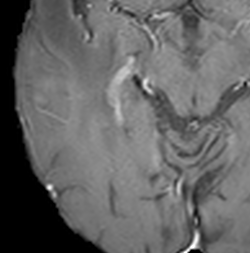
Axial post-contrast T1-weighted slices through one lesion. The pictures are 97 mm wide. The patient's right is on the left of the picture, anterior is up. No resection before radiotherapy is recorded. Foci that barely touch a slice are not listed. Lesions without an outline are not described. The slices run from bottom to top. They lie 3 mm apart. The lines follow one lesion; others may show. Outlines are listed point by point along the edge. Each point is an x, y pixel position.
Slice 1: the lesion has no outline here.
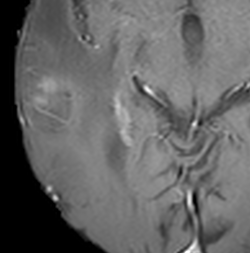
Slice 2: 10 × 9 mm, faint, outline 44,74 50,74 61,82 61,89 56,94 36,90 35,83.
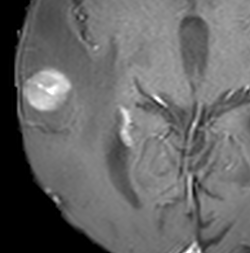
Slice 3: 20 × 18 mm, outline 38,69 58,69 72,82 69,99 52,113 38,112 22,95 22,83.
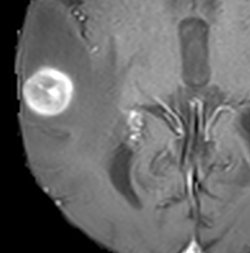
Slice 4: 23 × 21 mm, with a necrotic core, outline 39,65 69,71 80,87 74,107 55,119 33,116 21,101 21,86.
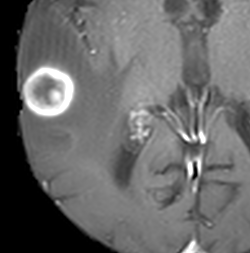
Slice 5: 23 × 22 mm, with a necrotic core, outline 44,60 65,64 78,78 75,104 57,119 36,116 21,98 24,77.
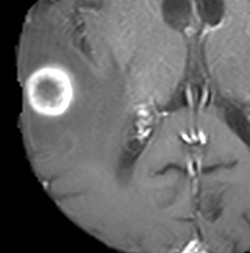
Slice 6: 22 × 21 mm, with a necrotic core, outline 49,62 65,66 80,82 71,110 57,119 42,119 26,105 24,82.
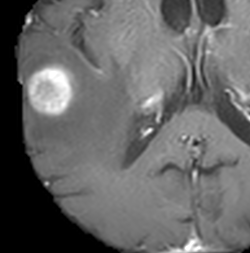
Slice 7: 22 × 20 mm, with a necrotic core, outline 44,66 65,66 74,75 74,99 57,118 44,118 27,100 28,77.
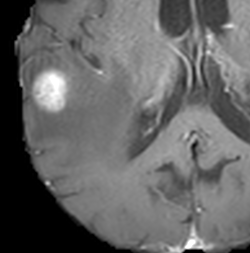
Slice 8: 18 × 15 mm, outline 46,69 62,71 69,78 66,104 57,113 41,108 33,94 35,80.
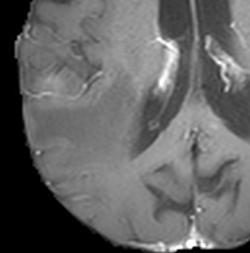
Slice 9: the lesion has no outline here.
Findings: The images show an enhancing mass in the right temporoparietal region. It measures 23 × 22 mm in the axial plane and 23 mm in total height, with a volume of 5.6 mL. About 12% of the lesion is necrotic.